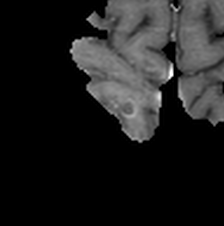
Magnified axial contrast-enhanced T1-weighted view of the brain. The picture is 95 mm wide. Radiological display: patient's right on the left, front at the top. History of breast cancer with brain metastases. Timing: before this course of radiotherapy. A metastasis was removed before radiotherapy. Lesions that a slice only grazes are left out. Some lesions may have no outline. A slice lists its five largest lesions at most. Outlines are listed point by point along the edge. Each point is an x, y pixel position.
- A faint lesion, 9 × 8 mm, lies in the right frontoparietal region. Position: outline 126,100 134,100 138,103 138,112 133,119 123,119 120,114.